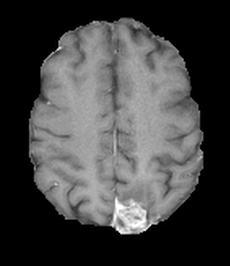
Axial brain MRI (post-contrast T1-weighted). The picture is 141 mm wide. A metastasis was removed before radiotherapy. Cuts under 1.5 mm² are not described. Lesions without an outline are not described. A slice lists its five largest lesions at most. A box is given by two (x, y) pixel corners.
- Enhancing tissue at the operated site in the left parieto-occipital region measures 31 × 23 mm. Its center does not enhance. Location in the picture: box (111, 197)-(158, 235).